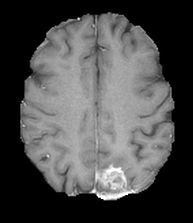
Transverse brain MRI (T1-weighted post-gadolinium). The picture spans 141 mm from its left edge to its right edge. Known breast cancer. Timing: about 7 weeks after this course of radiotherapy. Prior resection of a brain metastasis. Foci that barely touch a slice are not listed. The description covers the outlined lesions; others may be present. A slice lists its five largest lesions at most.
In the left parieto-occipital region there is enhancing tissue at the site of surgery, 27 × 18 mm.